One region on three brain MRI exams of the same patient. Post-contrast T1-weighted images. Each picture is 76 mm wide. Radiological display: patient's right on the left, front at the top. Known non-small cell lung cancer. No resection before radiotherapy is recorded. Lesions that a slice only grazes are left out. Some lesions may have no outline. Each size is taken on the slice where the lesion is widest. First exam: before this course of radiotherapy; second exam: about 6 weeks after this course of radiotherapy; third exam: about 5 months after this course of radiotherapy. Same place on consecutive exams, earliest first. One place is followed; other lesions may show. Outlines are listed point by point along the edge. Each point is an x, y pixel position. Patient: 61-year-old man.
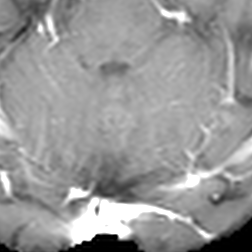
First exam: no lesion outlined at this place.
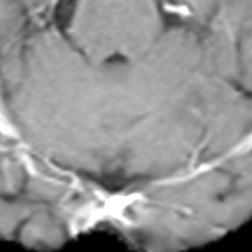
Second exam: no lesion outlined at this place.
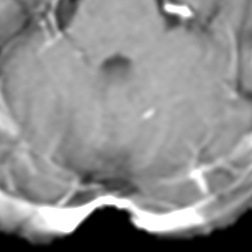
Third exam: 6 × 4 mm, 0.09 mL, faint, outline 151,105 158,108 158,115 144,121 140,113.
Target: a lesion in the left medial cerebellum. On the second exam, it has no outline yet. On the third exam, it has newly appeared (6 mm).